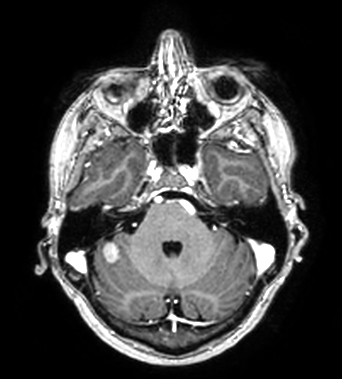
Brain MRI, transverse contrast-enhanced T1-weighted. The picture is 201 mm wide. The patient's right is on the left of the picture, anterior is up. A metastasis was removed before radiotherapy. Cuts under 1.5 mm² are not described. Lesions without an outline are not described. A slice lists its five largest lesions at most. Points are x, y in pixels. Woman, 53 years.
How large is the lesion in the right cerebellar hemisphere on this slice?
About 14 × 12 mm.
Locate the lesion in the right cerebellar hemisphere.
(110, 251).